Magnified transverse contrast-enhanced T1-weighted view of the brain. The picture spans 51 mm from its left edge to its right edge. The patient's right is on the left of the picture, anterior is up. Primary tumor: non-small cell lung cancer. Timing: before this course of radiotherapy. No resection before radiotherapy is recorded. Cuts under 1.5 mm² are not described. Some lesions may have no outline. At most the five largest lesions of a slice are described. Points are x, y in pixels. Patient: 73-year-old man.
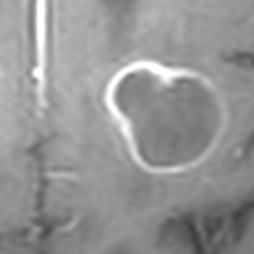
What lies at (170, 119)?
A ring-enhancing metastasis in the left frontoparietal region measures 27 × 23 mm. It is ring-enhancing with central necrosis.
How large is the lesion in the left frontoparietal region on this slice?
About 27 × 23 mm.